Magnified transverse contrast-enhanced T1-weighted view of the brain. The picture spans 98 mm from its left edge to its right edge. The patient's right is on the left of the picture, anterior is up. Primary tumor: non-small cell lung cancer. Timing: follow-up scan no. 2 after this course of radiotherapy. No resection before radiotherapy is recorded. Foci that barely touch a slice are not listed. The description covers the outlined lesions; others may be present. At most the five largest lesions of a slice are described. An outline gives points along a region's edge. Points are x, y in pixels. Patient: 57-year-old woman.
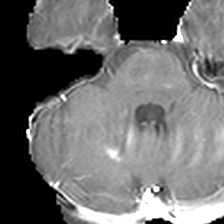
- In the right cerebellar hemisphere there is an enhancing metastasis, 10 × 6 mm. Location in the picture: outline 106,145 120,150 122,161 119,165 105,155 104,147.